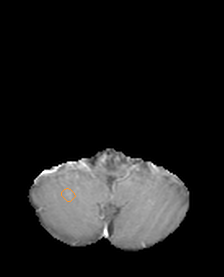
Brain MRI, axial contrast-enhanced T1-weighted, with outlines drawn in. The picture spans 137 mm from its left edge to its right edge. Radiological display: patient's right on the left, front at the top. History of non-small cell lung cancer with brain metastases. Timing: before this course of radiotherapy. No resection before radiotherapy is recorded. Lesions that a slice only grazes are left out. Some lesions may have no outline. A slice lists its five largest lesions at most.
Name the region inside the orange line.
In the right cerebellar hemisphere there is a faint lesion, 8 × 7 mm.